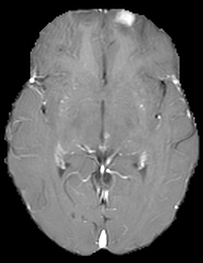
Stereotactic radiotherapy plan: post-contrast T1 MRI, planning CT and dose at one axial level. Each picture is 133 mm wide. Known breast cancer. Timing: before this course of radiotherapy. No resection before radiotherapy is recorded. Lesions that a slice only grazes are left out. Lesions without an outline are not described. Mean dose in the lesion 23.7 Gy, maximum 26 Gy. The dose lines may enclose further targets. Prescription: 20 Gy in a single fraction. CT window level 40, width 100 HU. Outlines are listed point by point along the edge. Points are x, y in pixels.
A metastatic lesion, 15 × 12 mm, lies in the left frontal lobe. In the picture: outline (121, 10) (127, 10) (135, 15) (136, 21) (131, 27) (122, 26) (113, 21) (116, 13).
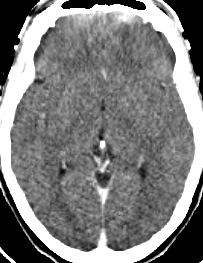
Planning CT at the same level.
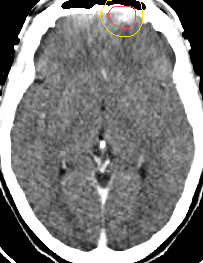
CT with isodose lines: the red line is the prescription dose and the yellow line half of it.
Findings: On this slice all or nearly all of the lesion lies inside the prescription line. The prescription dose covers 94% of the lesion's volume.